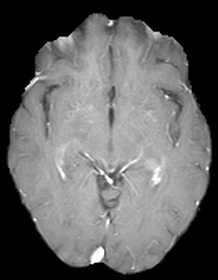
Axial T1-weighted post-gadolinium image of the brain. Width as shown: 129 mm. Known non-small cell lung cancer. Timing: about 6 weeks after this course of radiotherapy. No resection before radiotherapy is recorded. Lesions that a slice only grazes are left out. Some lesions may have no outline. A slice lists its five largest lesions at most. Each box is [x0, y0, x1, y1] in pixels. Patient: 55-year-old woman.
There is a lesion in the left cerebral hemisphere, measuring 9 × 7 mm. Its enhancement is faint at this level. In the picture: box [144, 158, 157, 170].